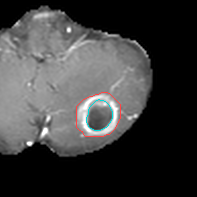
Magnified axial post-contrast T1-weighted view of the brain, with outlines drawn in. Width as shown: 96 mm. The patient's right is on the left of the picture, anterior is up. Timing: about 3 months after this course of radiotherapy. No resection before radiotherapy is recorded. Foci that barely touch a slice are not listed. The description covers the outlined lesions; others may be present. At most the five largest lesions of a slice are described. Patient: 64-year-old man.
Red: tumor; cyan: necrotic core.
- In the left cerebellar hemisphere there is an enhancing lesion, 24 × 21 mm. It is ring-enhancing with central necrosis.